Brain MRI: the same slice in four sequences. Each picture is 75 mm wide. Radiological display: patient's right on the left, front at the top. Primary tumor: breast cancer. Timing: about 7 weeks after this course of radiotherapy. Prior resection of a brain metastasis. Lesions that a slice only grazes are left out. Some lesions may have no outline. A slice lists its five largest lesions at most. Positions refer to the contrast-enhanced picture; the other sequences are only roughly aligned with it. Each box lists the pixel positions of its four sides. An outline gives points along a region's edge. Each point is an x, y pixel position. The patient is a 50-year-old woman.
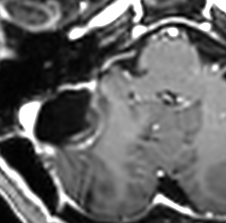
Post-contrast T1-weighted image.
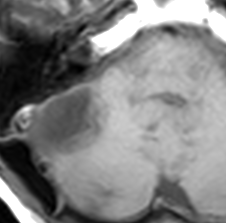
Pre-contrast T1-weighted image.
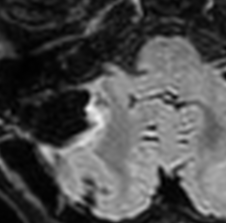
T2 FLAIR image.
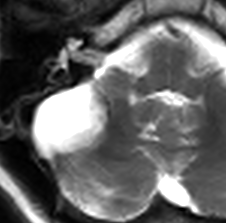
T2-weighted image.
Findings: Enhancing tissue at the operated site over the right cerebellar hemisphere measures 22 mm from end to end in two parts. T2/FLAIR-bright signal of 20 × 10 mm, in keeping with edema, is outlined beside it. Location in the picture: parts at box left=42, top=144, right=58, bottom=156 and outline (99, 123) (104, 123) (104, 131) (101, 137) (95, 141) (92, 146) (84, 150) (73, 149) (79, 142) (84, 140) (98, 126).
Impression: Enhancing tissue at the site of surgery over the right cerebellar hemisphere.